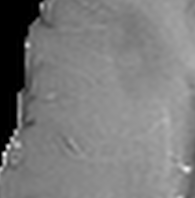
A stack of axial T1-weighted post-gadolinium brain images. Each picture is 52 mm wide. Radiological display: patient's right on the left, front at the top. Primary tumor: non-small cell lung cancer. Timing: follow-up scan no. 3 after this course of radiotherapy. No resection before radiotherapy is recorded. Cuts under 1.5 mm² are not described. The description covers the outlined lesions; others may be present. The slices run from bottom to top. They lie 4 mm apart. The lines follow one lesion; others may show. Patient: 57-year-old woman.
Slice 1: the lesion has no outline here.
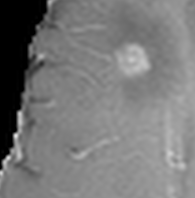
Slice 2: 11 × 10 mm.
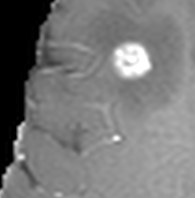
Slice 3: 13 × 12 mm.
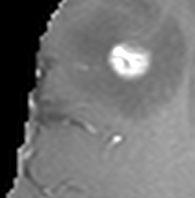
Slice 4: 13 × 10 mm.
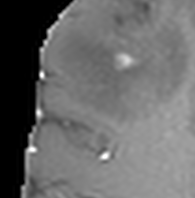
Slice 5: 6 × 6 mm.
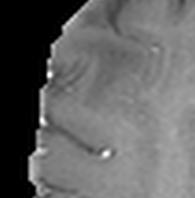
Slice 6: the lesion has no outline here.
Findings: The images show an enhancing lesion in the right frontal lobe. It measures 13 × 12 mm in the axial plane and 19 mm in total height, with a volume of 1.2 mL.